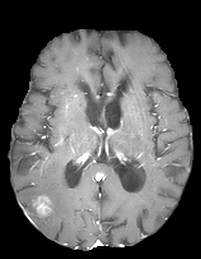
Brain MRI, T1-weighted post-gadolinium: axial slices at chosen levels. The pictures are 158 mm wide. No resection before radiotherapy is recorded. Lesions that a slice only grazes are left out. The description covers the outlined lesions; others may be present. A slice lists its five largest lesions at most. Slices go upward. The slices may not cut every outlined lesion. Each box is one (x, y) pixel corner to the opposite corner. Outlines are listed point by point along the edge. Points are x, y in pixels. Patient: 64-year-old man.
Slice 1: Enhancing lesion at the surface of the right cerebral hemisphere, 2 mm, box (26, 212) to (28, 215); enhancing mass in the right parieto-occipital region, 18 × 17 mm, box (32, 195) to (52, 217).
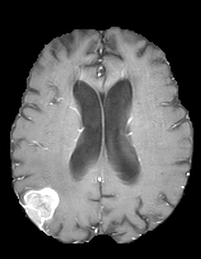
Slice 2: Enhancing mass in the right parieto-occipital region, 35 × 29 mm, box (23, 185) to (60, 229).
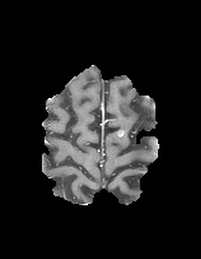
Slice 3: Metastasis in the left frontal lobe, 8 × 7 mm, box (116, 130) to (126, 138).
{"metastases": "3, total 18 mL", "largest by volume": "35 × 29 mm in the right parieto-occipital region"}